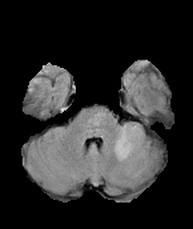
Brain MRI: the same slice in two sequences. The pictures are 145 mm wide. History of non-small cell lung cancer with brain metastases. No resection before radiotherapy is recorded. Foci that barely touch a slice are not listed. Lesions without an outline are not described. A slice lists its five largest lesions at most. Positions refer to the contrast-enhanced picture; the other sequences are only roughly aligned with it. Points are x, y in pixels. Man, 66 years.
FLAIR image.
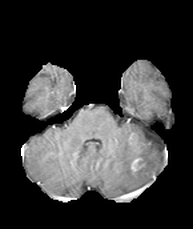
Post-contrast T1-weighted image.
A poorly enhancing lesion, 11 × 10 mm, lies in the left posterior fossa. Bright T2/FLAIR signal (edema or treatment change) of 16 × 16 mm surrounds it. Location in the picture: (134, 138). In the left cerebellar hemisphere there is an enhancing metastasis, 17 × 10 mm. No surrounding edema is seen on this slice. Location in the picture: (138, 163).